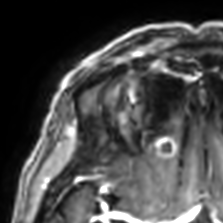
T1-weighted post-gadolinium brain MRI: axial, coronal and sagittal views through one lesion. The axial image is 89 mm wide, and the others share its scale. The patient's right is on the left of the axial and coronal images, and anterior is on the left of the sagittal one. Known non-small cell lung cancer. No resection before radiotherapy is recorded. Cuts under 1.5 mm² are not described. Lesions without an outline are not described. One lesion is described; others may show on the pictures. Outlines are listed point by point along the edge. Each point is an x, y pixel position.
Axial: 11 × 10 mm, outline (160, 137) (171, 137) (179, 142) (180, 151) (176, 157) (166, 160) (157, 156) (154, 143).
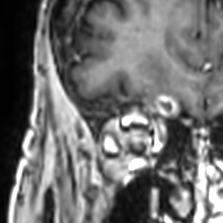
Coronal: 10 × 8 mm, outline (161, 93) (174, 97) (180, 111) (160, 115) (153, 103).
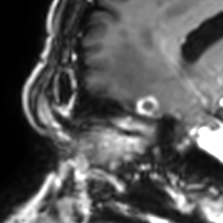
Sagittal: 10 × 9 mm, outline (152, 94) (159, 100) (159, 111) (154, 114) (138, 112) (137, 100) (140, 97) (146, 97).
There is an enhancing nodule in the right frontal lobe. Overall size: 11 × 10 mm axially, 8 mm craniocaudally; volume 0.40 mL. The non-enhancing core makes up 10% of its volume.